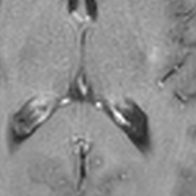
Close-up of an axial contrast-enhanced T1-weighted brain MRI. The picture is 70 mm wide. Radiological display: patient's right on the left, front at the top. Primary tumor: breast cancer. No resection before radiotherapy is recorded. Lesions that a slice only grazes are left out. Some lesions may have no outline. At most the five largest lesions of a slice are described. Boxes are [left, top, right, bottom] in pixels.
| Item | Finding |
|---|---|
| Lesion 1 | faint lesion in the left deep gray matter, 5 × 4 mm; box [150, 47, 158, 61] |